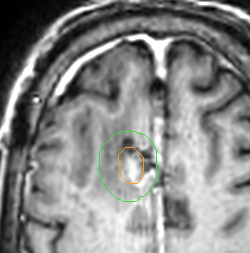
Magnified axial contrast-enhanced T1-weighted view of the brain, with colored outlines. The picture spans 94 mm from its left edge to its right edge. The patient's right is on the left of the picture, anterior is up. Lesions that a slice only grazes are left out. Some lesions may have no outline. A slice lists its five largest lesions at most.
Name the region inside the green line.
A faint lesion, 27 × 23 mm, lies in the right frontal lobe.
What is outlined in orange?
The necrotic core, 14 × 10 mm.